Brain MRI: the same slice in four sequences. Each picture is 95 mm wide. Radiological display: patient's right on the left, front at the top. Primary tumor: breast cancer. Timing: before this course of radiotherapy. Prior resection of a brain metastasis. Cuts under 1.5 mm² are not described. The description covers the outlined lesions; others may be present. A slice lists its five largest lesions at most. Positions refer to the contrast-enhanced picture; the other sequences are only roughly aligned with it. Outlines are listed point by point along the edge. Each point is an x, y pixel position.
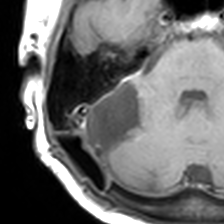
Unenhanced T1-weighted image.
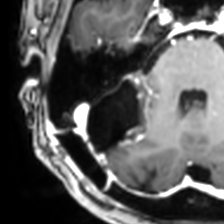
T1-weighted post-gadolinium image.
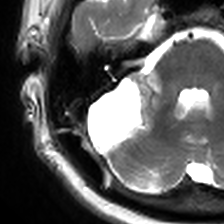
T2-weighted image.
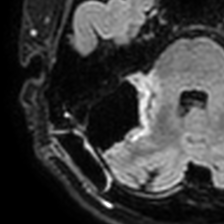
T2 FLAIR image.
Enhancing tissue at the site of surgery over the right cerebellar hemisphere measures 31 mm from end to end in three parts. Bright T2/FLAIR signal (edema or treatment change) of 30 × 18 mm is outlined beside it. Position: parts at outline 142,135 145,140 137,145 128,147 119,146 121,141 127,138 135,138 and outline 129,75 133,75 136,78 139,79 140,80 140,83 139,84 136,84 132,80 129,79 and outline 147,85 150,85 152,87 152,88 154,91 154,95 153,96 149,96 147,94 147,93 145,90 145,87.